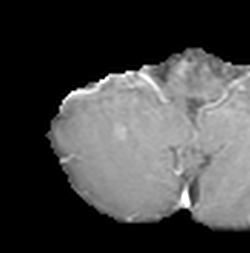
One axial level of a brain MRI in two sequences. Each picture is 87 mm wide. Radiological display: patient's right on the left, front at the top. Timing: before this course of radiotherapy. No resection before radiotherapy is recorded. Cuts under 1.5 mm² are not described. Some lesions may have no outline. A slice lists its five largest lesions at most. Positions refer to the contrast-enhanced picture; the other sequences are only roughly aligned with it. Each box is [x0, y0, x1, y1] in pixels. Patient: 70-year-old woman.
T1-weighted post-gadolinium image.
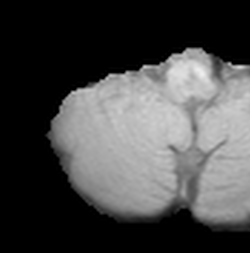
Pre-contrast T1-weighted image.
- There is a poorly enhancing lesion in the right cerebellar hemisphere, measuring 9 × 7 mm. Location in the picture: box [108, 122, 134, 143].